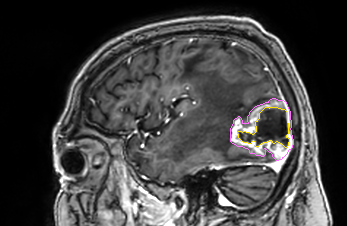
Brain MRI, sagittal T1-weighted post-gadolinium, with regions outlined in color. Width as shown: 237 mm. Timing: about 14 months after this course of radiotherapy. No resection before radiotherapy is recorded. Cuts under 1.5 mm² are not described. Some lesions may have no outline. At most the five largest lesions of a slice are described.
Magenta: tumor; yellow: necrotic core.
In the right cerebral hemisphere there is a centrally necrotic metastasis, 46 × 41 mm. It enhances as a rim around a necrotic center.